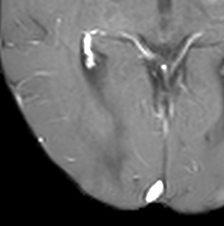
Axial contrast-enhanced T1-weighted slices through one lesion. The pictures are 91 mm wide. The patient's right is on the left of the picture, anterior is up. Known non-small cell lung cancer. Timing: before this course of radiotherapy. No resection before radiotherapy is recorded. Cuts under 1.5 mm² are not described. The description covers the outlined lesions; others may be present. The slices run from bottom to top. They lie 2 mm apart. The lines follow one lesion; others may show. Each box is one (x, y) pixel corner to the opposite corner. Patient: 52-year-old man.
Slice 1: the lesion has no outline here.
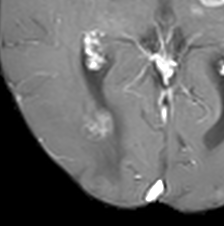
Slice 2: 15 × 12 mm, box (80, 110) to (112, 139).
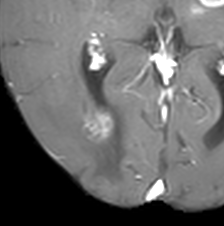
Slice 3: 14 × 14 mm, box (82, 110) to (115, 142).
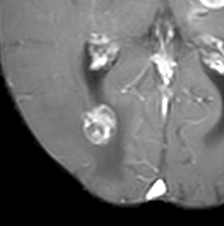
Slice 4: 18 × 16 mm, with a necrotic core, box (81, 102) to (120, 146).
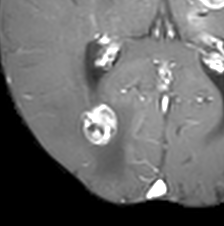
Slice 5: 18 × 16 mm, with a necrotic core, box (81, 105) to (117, 147).
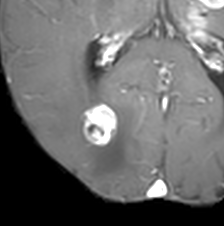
Slice 6: 18 × 16 mm, with a necrotic core, box (80, 105) to (119, 147).
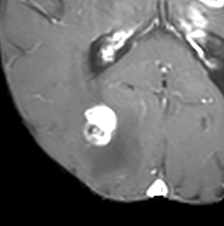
Slice 7: 18 × 16 mm, with a necrotic core, box (82, 105) to (119, 148).
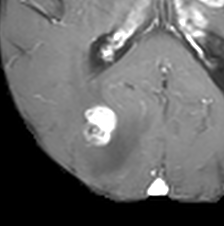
Slice 8: 17 × 14 mm, box (84, 105) to (117, 147).
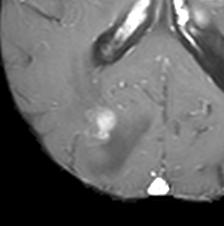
Slice 9: 16 × 12 mm, box (88, 108) to (117, 144).
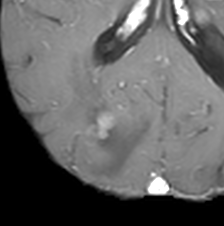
Slice 10: 12 × 8 mm, box (97, 112) to (115, 141).
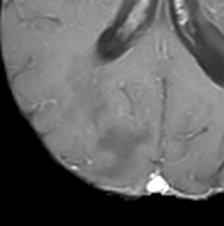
Slice 11: the lesion has no outline here.
There is a metastasis in the right parieto-occipital region. Overall size: 18 × 16 mm axially, 19 mm craniocaudally; volume 2.9 mL. About 5% of the lesion is necrotic.